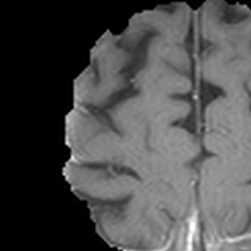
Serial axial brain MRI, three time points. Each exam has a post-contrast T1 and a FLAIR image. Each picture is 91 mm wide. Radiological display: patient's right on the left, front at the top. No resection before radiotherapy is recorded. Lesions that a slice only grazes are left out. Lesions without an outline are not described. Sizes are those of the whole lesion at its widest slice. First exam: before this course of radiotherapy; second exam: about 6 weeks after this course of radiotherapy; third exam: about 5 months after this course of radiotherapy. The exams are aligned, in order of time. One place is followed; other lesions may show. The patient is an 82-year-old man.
First exam: no lesion outlined at this place.
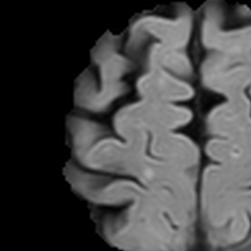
First exam, FLAIR image.
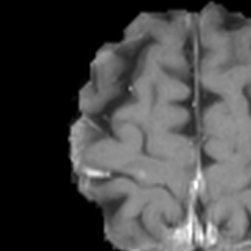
Second exam: 4 mm, 0.06 mL, faint.
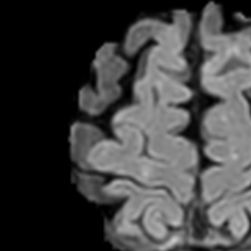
Second exam, FLAIR: no edema outlined at this level.
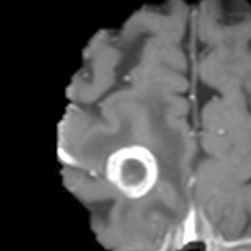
Third exam: 21 × 19 mm, 4.6 mL.
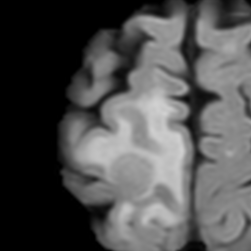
Third exam, FLAIR: edema 40 × 33 mm at this level, 26 mL in all.
{"lesion": "metastasis in the right frontoparietal region", "second exam": "has newly appeared (4 mm)", "third exam": "is larger: 21 mm, previously 4 mm"}